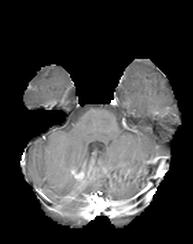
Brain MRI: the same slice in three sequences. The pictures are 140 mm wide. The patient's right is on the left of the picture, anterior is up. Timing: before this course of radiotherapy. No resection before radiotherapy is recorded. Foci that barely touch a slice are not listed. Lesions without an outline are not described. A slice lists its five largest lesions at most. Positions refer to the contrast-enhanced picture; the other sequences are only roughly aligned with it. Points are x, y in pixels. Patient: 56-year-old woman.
Post-contrast T1-weighted image.
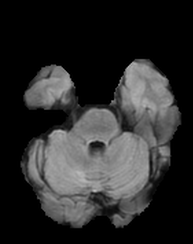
T2 FLAIR image.
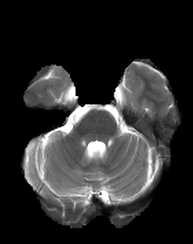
T2-weighted image.
{"lesion 1": "metastasis in the right cerebellar hemisphere, 12 × 8 mm, edema 7 × 4 mm beside it; (79, 177)"}